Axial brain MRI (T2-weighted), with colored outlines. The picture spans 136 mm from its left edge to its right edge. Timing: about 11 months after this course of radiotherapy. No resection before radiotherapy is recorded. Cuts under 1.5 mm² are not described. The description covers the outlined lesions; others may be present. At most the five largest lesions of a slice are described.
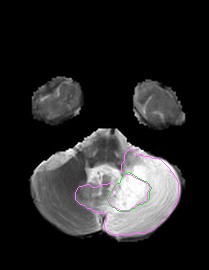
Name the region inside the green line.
A lesion, 29 × 24 mm, lies in the left cerebellar hemisphere.
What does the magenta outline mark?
Edema, covering 17.2 cm² of this slice.